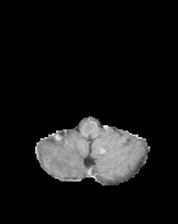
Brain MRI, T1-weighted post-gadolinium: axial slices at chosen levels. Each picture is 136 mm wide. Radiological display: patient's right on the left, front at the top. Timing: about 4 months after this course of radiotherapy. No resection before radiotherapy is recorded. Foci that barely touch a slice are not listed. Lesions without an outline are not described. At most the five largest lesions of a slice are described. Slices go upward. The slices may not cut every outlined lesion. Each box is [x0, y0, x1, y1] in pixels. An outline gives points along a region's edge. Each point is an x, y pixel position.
Slice 1: Faint lesion in the left medial cerebellum, 6 × 4 mm, (102, 151).
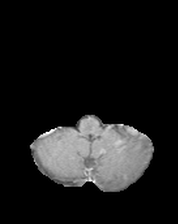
Slice 2: Faint lesion in the right cerebellar hemisphere, 3 mm, (72, 158); lesion in the left medial cerebellum, 5 mm, (103, 151).
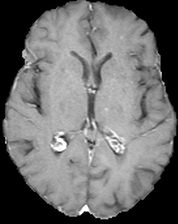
Slice 3: Lesion in the left deep gray matter, 3 mm, (106, 109).
{"metastases": "3, total 0.15 mL", "largest by volume": "6 × 4 mm in the left medial cerebellum", "compartments": "1 supratentorial, 2 infratentorial"}